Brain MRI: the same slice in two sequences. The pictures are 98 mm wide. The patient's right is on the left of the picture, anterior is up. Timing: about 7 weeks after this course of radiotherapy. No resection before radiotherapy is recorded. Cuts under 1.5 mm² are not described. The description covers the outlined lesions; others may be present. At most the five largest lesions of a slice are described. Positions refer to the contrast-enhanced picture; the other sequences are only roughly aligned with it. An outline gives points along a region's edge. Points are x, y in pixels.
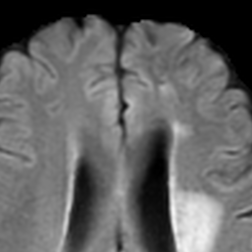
T2 FLAIR image.
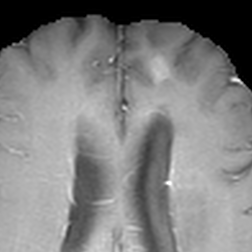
T1-weighted post-gadolinium image.
{"lesion 1": "enhancing metastasis in the left frontal lobe, 10 × 8 mm; outline 154,56 161,56 169,62 166,78 161,82 154,79 151,71 151,59"}